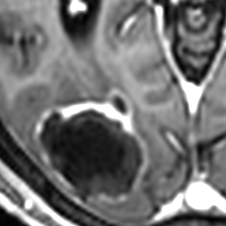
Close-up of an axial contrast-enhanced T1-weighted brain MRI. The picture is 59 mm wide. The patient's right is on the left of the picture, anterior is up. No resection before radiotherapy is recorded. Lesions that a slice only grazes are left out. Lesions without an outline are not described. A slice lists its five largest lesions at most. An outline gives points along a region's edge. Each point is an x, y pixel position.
{"lesion 1": "ring-enhancing lesion in the right parieto-occipital region, 32 × 27 mm, rim-enhancing; outline 75,100 109,100 132,115 149,167 122,202 68,194 39,156 32,130 41,114"}